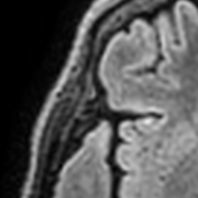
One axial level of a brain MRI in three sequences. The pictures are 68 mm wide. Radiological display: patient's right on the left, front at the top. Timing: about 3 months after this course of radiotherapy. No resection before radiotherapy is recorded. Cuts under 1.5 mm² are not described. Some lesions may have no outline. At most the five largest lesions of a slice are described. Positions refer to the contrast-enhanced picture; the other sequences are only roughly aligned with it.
FLAIR image.
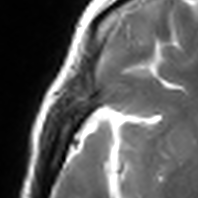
T2-weighted image.
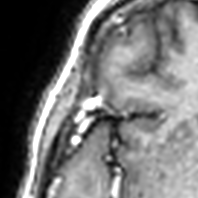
T1-weighted post-gadolinium image.
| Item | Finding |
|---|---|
| Lesion 1 | enhancing metastasis in the right insular region, 5 × 4 mm |